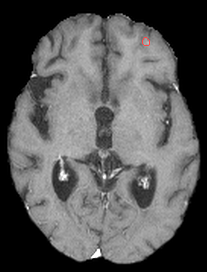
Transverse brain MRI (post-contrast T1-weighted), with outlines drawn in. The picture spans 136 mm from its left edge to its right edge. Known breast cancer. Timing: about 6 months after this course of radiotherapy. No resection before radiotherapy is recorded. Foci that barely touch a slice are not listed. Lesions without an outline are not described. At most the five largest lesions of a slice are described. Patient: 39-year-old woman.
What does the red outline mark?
At the surface of the left frontal lobe there is a faint lesion, 5 × 4 mm.